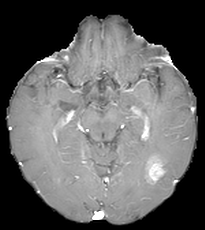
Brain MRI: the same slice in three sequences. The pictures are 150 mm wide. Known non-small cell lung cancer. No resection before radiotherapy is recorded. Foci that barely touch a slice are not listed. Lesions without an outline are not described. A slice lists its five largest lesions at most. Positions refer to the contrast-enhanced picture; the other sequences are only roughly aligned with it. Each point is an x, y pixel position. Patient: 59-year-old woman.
Post-contrast T1-weighted image.
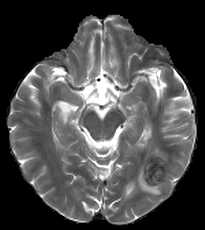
T2-weighted image.
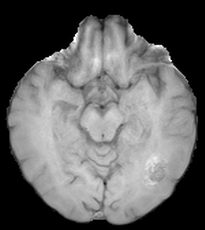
Unenhanced T1-weighted image.
An enhancing mass in the left cerebral hemisphere measures 26 × 17 mm. Bright T2/FLAIR signal (edema or treatment change) of 38 × 25 mm surrounds it. Position: (154, 170).